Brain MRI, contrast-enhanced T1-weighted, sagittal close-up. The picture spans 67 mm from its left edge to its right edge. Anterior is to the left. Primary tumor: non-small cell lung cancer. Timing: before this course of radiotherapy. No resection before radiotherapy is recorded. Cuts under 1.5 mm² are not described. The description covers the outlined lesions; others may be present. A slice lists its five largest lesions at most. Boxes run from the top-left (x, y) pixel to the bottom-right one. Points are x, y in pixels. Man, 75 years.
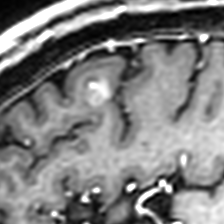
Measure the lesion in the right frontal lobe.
About 10 × 9 mm.
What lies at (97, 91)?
In the right frontal lobe there is an enhancing lesion, 10 × 9 mm.
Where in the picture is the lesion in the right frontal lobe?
Box (83, 79) to (114, 109).